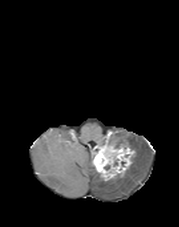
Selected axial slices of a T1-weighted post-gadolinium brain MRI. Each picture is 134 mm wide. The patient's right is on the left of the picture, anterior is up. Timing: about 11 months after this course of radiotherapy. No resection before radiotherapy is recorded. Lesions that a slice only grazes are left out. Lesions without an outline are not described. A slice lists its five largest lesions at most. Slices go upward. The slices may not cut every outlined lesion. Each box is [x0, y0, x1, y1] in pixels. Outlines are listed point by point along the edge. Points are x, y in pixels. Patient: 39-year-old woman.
Slice 1: Enhancing lesion in the left cerebellar hemisphere, 37 × 32 mm.
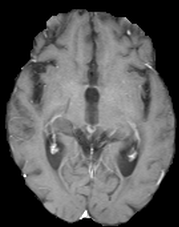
Slice 2: Enhancing lesion at the surface of the left frontal lobe, 6 × 4 mm.
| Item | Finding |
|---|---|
| Metastases | 2, total 14 mL |
| Largest by volume | 37 × 32 mm in the left cerebellar hemisphere |
| Compartments | 1 supratentorial, 1 infratentorial |